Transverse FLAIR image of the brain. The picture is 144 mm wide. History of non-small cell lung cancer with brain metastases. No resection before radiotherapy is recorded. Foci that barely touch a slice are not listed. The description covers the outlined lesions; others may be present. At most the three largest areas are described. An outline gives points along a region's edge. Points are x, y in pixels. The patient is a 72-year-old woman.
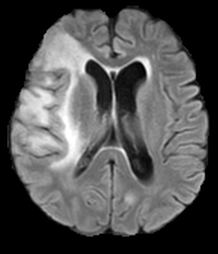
{"edema 1": "94 × 38 mm over the right frontal region; outline (53, 27) (60, 27) (91, 55) (86, 72) (72, 91) (69, 106) (70, 126) (79, 131) (82, 156) (77, 164) (54, 169) (50, 165) (69, 151) (63, 134) (64, 124) (56, 112) (64, 102) (71, 76) (65, 68) (46, 71) (43, 54) (41, 65) (34, 61) (44, 38) (54, 36) (50, 33)", "edema 2": "45 × 33 mm in the right frontoparietal region; outline (37, 87) (52, 94) (54, 105) (47, 109) (51, 125) (48, 127) (36, 125) (35, 127) (56, 139) (60, 145) (59, 148) (44, 146) (42, 152) (36, 152) (32, 146) (23, 144) (24, 135) (18, 128) (19, 119) (16, 115) (18, 107) (22, 104) (23, 91) (29, 89) (33, 94), except outline (22, 115) (29, 116) (32, 121) (25, 127) (21, 126)", "edema 3": "8 × 8 mm; outline (128, 191) (133, 191) (136, 194) (135, 200) (132, 202) (127, 202) (125, 200) (125, 193)"}